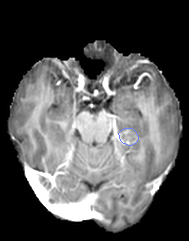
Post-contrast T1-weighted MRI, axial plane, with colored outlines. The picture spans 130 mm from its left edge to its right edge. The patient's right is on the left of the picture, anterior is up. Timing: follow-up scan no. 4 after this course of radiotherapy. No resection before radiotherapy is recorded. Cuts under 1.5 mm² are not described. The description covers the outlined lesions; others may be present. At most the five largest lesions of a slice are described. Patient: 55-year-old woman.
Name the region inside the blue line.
A lesion in the left cerebral hemisphere measures 14 × 11 mm. It is faint on this slice.